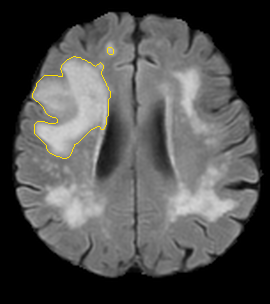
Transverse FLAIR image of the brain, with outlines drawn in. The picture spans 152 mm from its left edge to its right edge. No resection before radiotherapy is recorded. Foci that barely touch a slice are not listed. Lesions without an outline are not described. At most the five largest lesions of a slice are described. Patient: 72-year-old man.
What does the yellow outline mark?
FLAIR-bright signal (edema or treatment change), covering 16.1 cm² of this slice.